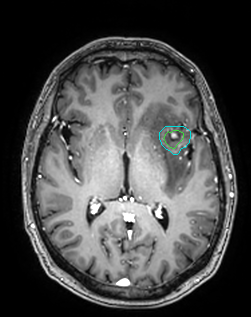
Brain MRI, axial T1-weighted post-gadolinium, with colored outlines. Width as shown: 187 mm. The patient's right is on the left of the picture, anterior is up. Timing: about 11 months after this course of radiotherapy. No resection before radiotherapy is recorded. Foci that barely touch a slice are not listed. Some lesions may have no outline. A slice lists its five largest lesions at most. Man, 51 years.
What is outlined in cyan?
In the left cerebral hemisphere there is a poorly enhancing lesion, 23 × 22 mm.
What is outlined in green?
The necrotic core, 15 × 13 mm.